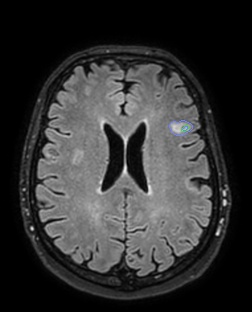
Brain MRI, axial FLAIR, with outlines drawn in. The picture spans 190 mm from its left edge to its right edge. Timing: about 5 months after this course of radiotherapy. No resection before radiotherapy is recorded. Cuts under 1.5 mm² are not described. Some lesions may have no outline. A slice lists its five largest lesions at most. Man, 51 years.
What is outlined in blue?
FLAIR-bright signal (edema or treatment change), covering 1.3 cm² of this slice.
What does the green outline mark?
In the left frontal lobe there is a metastasis, 6 × 4 mm.